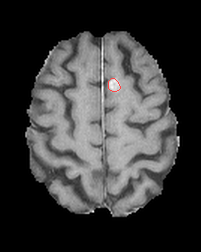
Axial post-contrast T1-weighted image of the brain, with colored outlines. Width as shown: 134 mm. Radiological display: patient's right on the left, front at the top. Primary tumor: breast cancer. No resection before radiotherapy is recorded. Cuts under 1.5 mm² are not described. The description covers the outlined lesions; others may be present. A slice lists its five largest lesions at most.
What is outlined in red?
An enhancing lesion in the left frontal lobe measures 9 × 7 mm.